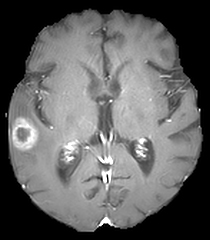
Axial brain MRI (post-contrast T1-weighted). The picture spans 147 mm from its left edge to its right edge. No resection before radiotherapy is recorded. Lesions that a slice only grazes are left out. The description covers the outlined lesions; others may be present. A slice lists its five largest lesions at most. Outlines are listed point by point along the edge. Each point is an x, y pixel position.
An enhancing metastasis, 26 × 21 mm, lies in the right temporal lobe. It has a non-enhancing center. In the picture: outline 17,115 28,117 41,133 28,153 18,150 9,140 10,122.